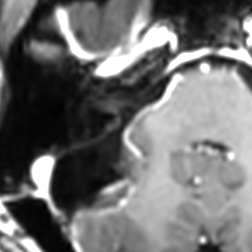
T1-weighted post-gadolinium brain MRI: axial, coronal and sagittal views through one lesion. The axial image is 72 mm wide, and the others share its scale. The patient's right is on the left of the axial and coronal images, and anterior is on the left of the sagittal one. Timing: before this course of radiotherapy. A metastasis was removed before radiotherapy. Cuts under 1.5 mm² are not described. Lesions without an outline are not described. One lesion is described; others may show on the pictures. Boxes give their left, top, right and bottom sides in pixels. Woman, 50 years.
Axial: 9 × 4 mm, box left=100, top=180, right=127, bottom=198.
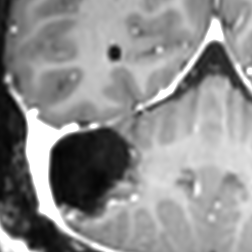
Coronal: 4 mm, faint, box left=112, top=183, right=127, bottom=188.
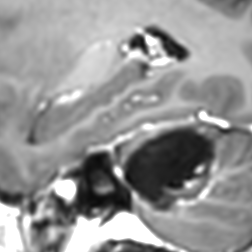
Sagittal: 4 mm, box left=182, top=183, right=197, bottom=188.
{"lesion": "enhancing tissue at the site of surgery at the surface of the right cerebellar hemisphere", "size": "9 × 4 mm axial, 1 mm high, 0.02 mL"}